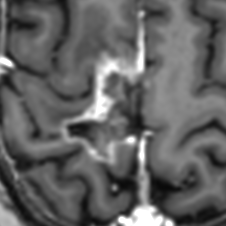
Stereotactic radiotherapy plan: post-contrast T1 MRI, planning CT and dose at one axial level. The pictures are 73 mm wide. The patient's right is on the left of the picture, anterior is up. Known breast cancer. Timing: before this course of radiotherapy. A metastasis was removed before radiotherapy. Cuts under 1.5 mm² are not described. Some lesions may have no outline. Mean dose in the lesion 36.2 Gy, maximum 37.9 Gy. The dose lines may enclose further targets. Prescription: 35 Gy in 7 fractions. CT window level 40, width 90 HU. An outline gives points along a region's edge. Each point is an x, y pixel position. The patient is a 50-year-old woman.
Enhancing tissue at the operated site over the right frontoparietal region measures 36 mm long and up to 7 mm thick. Location in the picture: outline (103, 56) (125, 61) (134, 67) (135, 77) (129, 79) (115, 73) (112, 74) (104, 89) (105, 93) (113, 99) (113, 106) (106, 120) (101, 123) (84, 120) (70, 126) (67, 131) (75, 137) (85, 138) (103, 156) (107, 152) (107, 142) (115, 141) (120, 159) (114, 166) (95, 162) (78, 145) (68, 144) (60, 137) (61, 120) (82, 113) (91, 105) (94, 99) (94, 70).
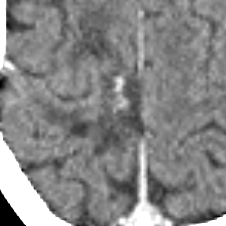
Planning CT at the same level.
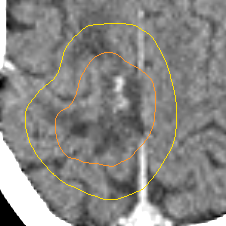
CT with isodose lines: the orange line is the prescription dose and the yellow line half of it.
The prescription line encloses all or nearly all of the lesion on this slice. The prescription dose covers 89% of the lesion's volume. The half-dose line encloses 57 × 49 mm on this slice.